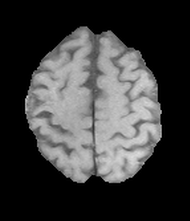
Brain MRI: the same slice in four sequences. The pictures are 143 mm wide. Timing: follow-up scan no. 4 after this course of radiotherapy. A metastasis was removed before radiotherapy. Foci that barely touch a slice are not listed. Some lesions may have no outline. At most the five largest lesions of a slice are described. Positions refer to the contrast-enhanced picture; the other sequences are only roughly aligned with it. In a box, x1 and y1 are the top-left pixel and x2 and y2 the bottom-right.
Pre-contrast T1-weighted image.
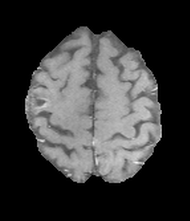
Post-contrast T1-weighted image.
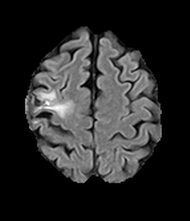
FLAIR image.
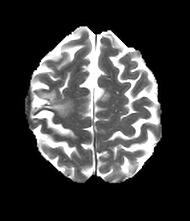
T2-weighted image.
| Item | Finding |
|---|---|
| Lesion 1 | outlined tissue at the site of surgery in the right frontoparietal region, 15 × 12 mm, faint, edema 28 × 18 mm; box x1=32 y1=95 x2=50 y2=114 |